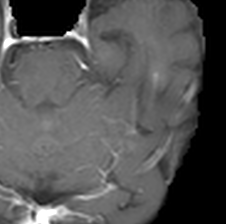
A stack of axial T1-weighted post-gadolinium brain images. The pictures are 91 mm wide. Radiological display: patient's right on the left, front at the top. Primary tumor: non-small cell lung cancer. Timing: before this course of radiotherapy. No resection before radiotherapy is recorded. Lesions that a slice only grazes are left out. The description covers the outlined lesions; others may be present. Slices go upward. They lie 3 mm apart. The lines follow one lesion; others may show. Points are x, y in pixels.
Slice 1: the lesion has no outline here.
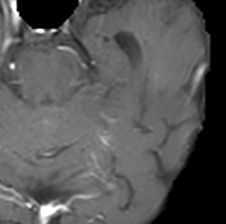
Slice 2: 6 × 4 mm, faint, (103, 141).
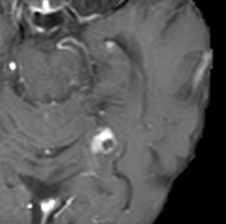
Slice 3: 13 × 11 mm, with a necrotic core, (103, 142).
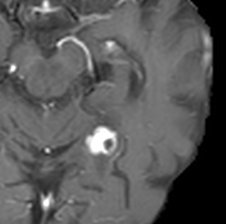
Slice 4: 16 × 14 mm, (103, 141).
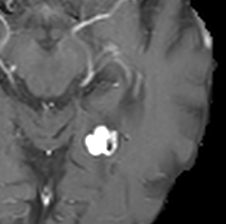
Slice 5: 16 × 14 mm, (103, 140).
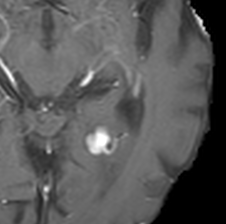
Slice 6: 14 × 13 mm, (99, 142).
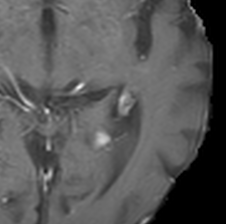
Slice 7: 8 × 7 mm, (102, 140).
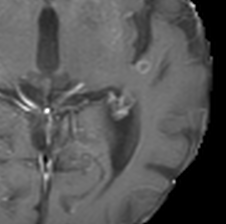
Slice 8: the lesion has no outline here.
Findings: There is a metastasis in the left cerebral hemisphere. Overall size: 16 × 14 mm axially, 20 mm craniocaudally; volume 1.7 mL. The non-enhancing core makes up 7% of its volume.